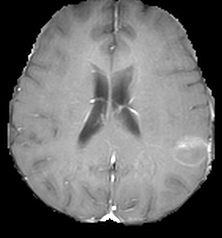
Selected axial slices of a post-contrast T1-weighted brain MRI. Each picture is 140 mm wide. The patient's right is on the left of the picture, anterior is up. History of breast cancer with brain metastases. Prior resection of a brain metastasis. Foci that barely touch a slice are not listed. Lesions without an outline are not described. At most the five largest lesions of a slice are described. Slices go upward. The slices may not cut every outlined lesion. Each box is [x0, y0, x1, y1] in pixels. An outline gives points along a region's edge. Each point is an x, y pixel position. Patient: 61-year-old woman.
Slice 1: Outlined tissue at the site of surgery in the left parietal lobe, 19 × 9 mm, outline 185,136 201,136 204,143 197,149 177,150 174,143.
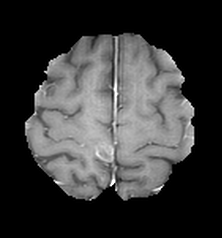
Slice 2: Lesion in the right frontoparietal region, 12 × 8 mm, outline 100,142 111,144 112,151 106,153 102,150 96,153 94,148.
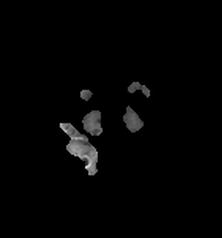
Slice 3: Lesion in the right frontoparietal region, 10 × 6 mm, outline 85,153 90,158 90,167 88,168 85,168 86,163 80,159 80,156.
Findings: Two metastases are outlined on this exam, with a total volume of 0.43 mL. The largest by volume lies in the right frontoparietal region and measures 12 × 8 mm. Outlined tissue at the operated site in the left parietal lobe measures 19 × 10 mm.
Impression: Multiple brain metastases.